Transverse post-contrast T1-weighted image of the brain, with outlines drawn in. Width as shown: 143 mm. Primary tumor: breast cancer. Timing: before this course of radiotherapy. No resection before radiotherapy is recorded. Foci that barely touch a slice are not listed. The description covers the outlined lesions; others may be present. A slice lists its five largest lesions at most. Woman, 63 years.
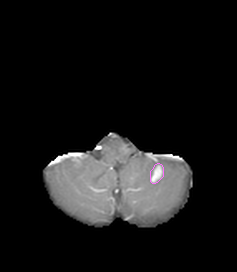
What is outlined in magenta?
In the left cerebellar hemisphere there is a metastasis, 12 × 8 mm.